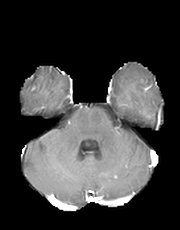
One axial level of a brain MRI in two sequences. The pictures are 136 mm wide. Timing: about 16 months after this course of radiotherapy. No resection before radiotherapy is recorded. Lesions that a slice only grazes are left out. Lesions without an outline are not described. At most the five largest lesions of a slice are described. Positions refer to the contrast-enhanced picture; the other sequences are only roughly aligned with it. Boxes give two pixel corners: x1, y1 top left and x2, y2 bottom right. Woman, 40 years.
Post-contrast T1-weighted image.
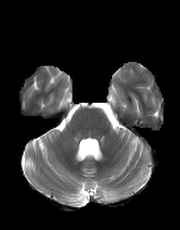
T2-weighted image.
- In the left cerebellar hemisphere there is a faint lesion, 15 × 7 mm. Position: box x1=99 y1=171 x2=119 y2=181.